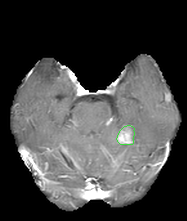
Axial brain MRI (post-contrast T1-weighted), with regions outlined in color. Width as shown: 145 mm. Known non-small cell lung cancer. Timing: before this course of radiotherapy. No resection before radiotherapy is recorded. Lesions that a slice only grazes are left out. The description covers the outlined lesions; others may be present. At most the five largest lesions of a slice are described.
Green: tumor.
In the left cerebellar hemisphere there is an enhancing lesion, 16 × 14 mm.